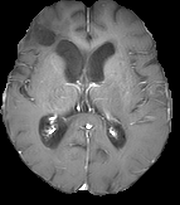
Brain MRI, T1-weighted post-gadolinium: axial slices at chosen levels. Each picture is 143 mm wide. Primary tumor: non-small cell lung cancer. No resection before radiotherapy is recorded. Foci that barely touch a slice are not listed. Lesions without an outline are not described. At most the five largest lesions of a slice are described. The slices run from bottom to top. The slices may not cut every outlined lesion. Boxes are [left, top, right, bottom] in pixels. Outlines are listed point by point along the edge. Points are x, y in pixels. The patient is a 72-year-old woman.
Slice 1: Lesion in the left parieto-occipital region, 15 × 9 mm, outline 98,149 103,149 111,155 111,161 108,166 97,155.
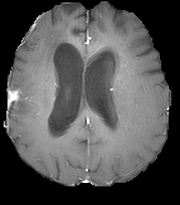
Slice 2: Enhancing lesion in the right frontoparietal region, 12 × 10 mm, outline 18,89 20,91 20,99 19,101 10,102 9,101 9,92 10,91 14,91.
Two metastases are outlined on this exam, with a total volume of 1.5 mL. The largest by volume, 12 × 10 mm, is in the right frontoparietal region.